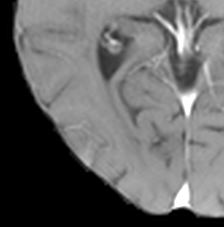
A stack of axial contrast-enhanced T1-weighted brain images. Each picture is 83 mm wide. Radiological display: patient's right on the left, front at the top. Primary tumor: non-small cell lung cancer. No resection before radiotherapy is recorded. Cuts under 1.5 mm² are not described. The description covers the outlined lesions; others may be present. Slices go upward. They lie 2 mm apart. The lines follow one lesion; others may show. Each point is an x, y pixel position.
Slice 1: the lesion has no outline here.
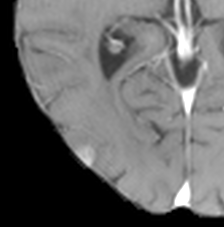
Slice 2: 9 × 7 mm, faint, (87, 153).
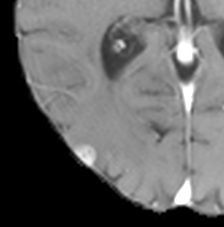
Slice 3: 8 × 6 mm, (85, 152).
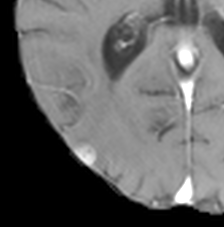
Slice 4: 8 × 7 mm, (87, 153).
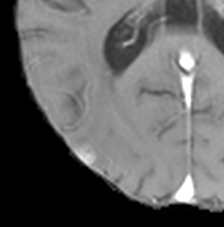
Slice 5: 8 × 6 mm, (87, 153).
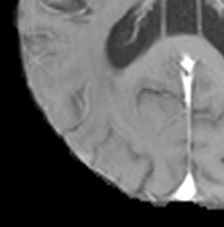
Slice 6: the lesion has no outline here.
There is an enhancing metastasis at the surface of the right parieto-occipital region. It measures 9 × 7 mm in the axial plane and 9 mm in total height, with a volume of 0.32 mL.